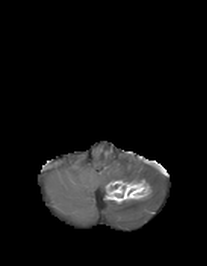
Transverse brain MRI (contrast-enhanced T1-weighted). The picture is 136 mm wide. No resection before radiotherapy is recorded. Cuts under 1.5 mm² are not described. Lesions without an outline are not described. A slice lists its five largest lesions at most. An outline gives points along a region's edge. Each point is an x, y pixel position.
A metastasis in the left cerebellar hemisphere measures 33 × 19 mm. It is partly non-enhancing, probably from necrosis. In the picture: outline (119, 179) (125, 182) (144, 179) (152, 185) (153, 194) (145, 200) (130, 199) (121, 203) (105, 200) (107, 195) (104, 191) (105, 184) (110, 180).